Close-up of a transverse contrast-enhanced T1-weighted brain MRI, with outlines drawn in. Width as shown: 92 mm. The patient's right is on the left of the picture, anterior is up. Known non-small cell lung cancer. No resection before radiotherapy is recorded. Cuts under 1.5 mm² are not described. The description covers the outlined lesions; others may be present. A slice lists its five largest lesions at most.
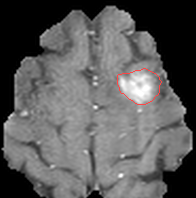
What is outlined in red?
In the left frontal lobe there is an enhancing mass, 21 × 17 mm.